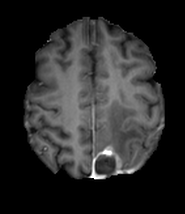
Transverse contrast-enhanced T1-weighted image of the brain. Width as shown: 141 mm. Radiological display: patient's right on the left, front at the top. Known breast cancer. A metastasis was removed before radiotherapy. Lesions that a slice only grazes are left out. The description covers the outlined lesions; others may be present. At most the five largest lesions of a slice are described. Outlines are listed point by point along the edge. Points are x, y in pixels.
{"lesion 1": "enhancing tissue at the operated site in the left parieto-occipital region, 30 × 25 mm, non-enhancing center; outline 110,145 120,155 123,161 123,171 111,174 105,179 90,178 89,174 93,171 94,156"}